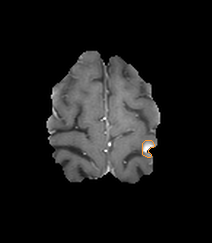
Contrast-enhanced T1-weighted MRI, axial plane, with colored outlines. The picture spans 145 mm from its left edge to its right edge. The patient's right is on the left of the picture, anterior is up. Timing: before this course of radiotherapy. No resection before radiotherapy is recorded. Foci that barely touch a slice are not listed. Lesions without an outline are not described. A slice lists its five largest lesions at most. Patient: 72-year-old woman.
Orange: tumor.
In the left frontoparietal region there is an enhancing lesion, 12 × 10 mm.